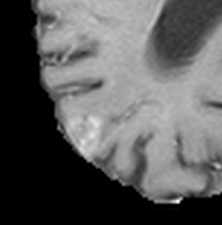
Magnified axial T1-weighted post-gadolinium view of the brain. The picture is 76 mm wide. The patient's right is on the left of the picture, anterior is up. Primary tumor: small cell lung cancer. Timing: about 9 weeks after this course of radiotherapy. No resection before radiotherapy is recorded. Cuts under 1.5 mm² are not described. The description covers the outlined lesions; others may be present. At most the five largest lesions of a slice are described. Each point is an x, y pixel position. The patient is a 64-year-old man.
Findings: A lesion in the right parieto-occipital region measures 15 × 10 mm. Location in the picture: (81, 132).
Impression: Lesion in the right parieto-occipital region.